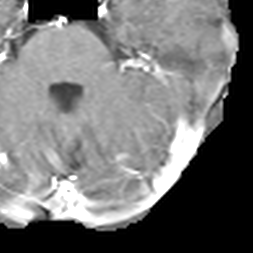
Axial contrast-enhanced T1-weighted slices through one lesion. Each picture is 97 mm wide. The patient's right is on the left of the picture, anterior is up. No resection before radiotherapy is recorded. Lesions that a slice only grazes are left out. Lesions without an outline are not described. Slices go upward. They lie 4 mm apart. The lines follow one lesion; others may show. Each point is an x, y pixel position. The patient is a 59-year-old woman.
Slice 1: the lesion has no outline here.
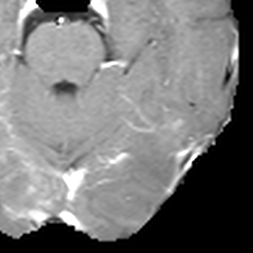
Slice 2: 10 × 5 mm, faint, (175, 124).
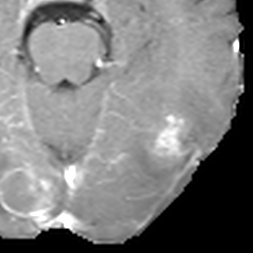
Slice 3: 21 × 15 mm, (166, 145).
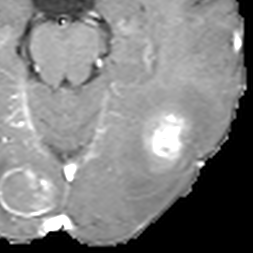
Slice 4: 25 × 18 mm, (162, 142).
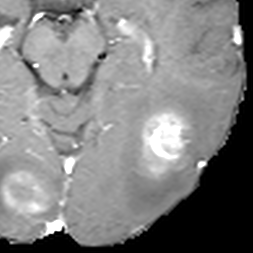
Slice 5: 28 × 21 mm, (163, 150).
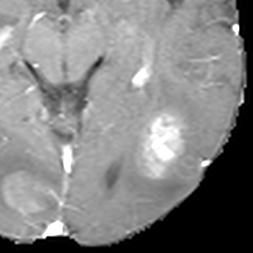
Slice 6: 26 × 19 mm, (161, 143).
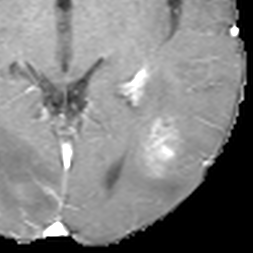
Slice 7: 25 × 15 mm, (160, 140).
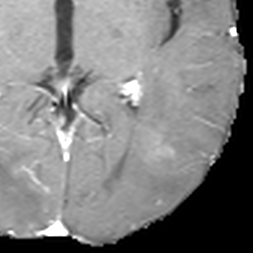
Slice 8: 11 × 9 mm, faint, (158, 149).
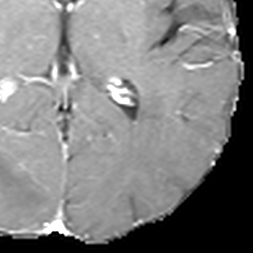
Slice 9: the lesion has no outline here.
- There is an enhancing metastasis in the left cerebral hemisphere.
- It measures 28 × 21 mm in the axial plane and 26 mm in total height, with a volume of 6.4 mL.